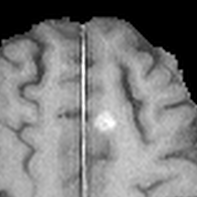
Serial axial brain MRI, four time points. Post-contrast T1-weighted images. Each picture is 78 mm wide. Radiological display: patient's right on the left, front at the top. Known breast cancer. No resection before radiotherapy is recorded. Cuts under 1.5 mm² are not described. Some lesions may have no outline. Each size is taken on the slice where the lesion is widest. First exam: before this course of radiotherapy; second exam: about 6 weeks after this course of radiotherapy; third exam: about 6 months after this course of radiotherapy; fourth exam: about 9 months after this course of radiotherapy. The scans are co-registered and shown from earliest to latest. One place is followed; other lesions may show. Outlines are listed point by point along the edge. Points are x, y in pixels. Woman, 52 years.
First exam: 11 × 9 mm, 0.66 mL, outline (101, 112) (106, 112) (115, 119) (115, 129) (108, 133) (102, 132) (95, 125) (95, 118).
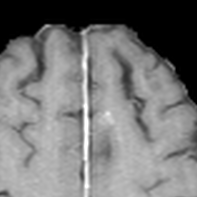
Second exam: 9 × 5 mm, 0.28 mL, faint, outline (104, 112) (110, 113) (115, 121) (108, 128) (102, 127) (97, 122).
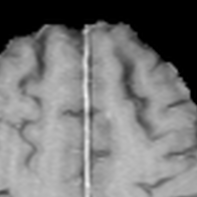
Third exam: 7 × 5 mm, 0.12 mL, faint, outline (107, 111) (112, 113) (112, 119) (101, 120) (102, 114).
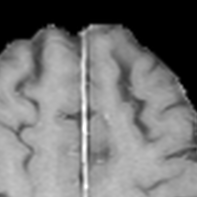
Fourth exam: 6 × 4 mm, 0.09 mL, faint, outline (105, 112) (115, 120) (112, 126) (103, 120) (102, 116).
A lesion in the left frontal lobe is followed. On the second exam, it is smaller: 9 mm, previously 11 mm (volume 0.66 to 0.28 mL). On the third exam, it measures 7 mm against 9 mm before (volume 0.28 to 0.12 mL). On the fourth exam, it measures 6 mm against 7 mm before (volume 0.12 to 0.09 mL).